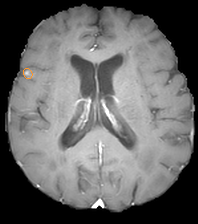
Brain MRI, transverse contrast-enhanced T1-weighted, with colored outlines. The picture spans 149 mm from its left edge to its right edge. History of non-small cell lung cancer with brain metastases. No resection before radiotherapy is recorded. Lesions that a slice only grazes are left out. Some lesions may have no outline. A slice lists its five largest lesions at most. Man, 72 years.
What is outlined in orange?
At the surface of the right frontal lobe there is a faint lesion, 8 × 6 mm.